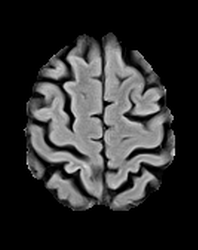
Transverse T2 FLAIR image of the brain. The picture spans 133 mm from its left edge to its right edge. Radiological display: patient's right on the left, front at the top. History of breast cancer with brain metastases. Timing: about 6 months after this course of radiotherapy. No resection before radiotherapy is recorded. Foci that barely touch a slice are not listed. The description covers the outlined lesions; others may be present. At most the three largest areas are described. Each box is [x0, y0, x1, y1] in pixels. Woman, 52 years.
Edema of 17 × 9 mm is seen at this level, with no outlined lesion in it. Extent of the bright signal: box [104, 76, 117, 100].